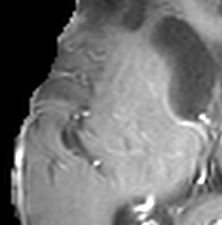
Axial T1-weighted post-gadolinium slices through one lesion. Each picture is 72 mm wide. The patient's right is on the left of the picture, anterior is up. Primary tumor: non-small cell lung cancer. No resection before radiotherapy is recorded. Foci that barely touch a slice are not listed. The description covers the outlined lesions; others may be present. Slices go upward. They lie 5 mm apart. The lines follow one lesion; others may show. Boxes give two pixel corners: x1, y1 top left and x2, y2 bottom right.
Slice 1: the lesion has no outline here.
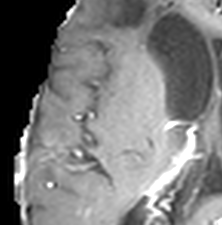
Slice 2: 10 × 9 mm, faint, box x1=39 y1=134 x2=68 y2=164.
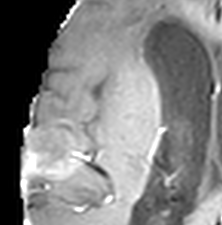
Slice 3: 23 × 20 mm, with a necrotic core, box x1=23 y1=118 x2=91 y2=180.
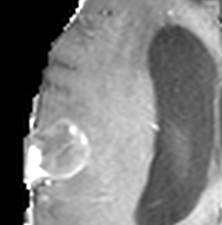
Slice 4: 21 × 20 mm, with a necrotic core, box x1=33 y1=118 x2=91 y2=180.
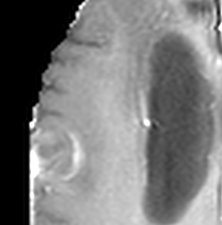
Slice 5: 18 × 17 mm, with a necrotic core, box x1=34 y1=128 x2=85 y2=180.
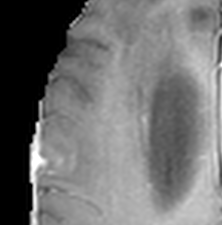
Slice 6: 12 × 7 mm, faint, box x1=42 y1=150 x2=76 y2=171.
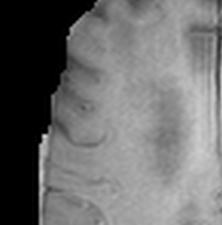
Slice 7: the lesion has no outline here.
- The images show an enhancing lesion in the right frontoparietal region.
- Overall size: 23 × 20 mm axially, 25 mm craniocaudally; volume 4.8 mL.
- The non-enhancing core makes up 14% of its volume.